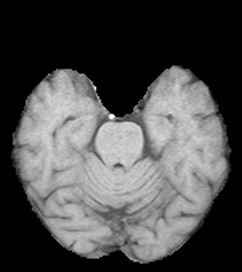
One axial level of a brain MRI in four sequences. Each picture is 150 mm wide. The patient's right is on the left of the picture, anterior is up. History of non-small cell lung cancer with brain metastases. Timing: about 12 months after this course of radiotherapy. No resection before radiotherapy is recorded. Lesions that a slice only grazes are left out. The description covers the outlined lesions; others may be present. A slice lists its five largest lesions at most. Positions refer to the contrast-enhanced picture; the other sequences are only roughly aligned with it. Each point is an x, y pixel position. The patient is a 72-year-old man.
Pre-contrast T1-weighted image.
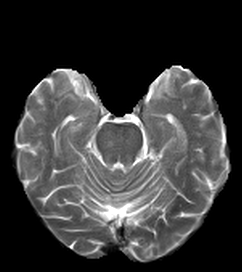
T2-weighted image.
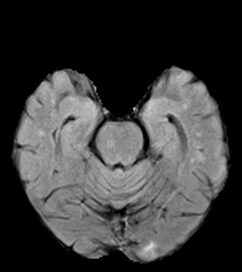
T2 FLAIR image.
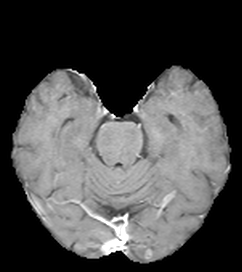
Contrast-enhanced T1-weighted image.
Findings: A poorly enhancing lesion, 7 × 5 mm, lies in the left occipital lobe. T2/FLAIR-bright signal of 6 × 4 mm, in keeping with edema, is outlined beside it. Position: (149, 253).
Impression: Poorly enhancing lesion in the left occipital lobe.